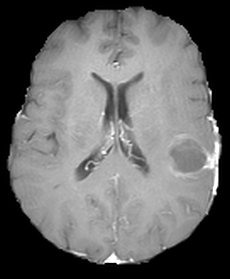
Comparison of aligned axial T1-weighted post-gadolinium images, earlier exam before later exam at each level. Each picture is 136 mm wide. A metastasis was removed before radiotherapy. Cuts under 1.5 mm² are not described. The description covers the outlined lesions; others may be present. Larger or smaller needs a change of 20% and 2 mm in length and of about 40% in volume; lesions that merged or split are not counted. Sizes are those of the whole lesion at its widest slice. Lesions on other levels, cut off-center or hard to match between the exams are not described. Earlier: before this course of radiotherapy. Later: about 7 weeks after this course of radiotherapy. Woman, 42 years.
Level 1, earlier: enhancing tissue at the operated site in the left cerebral hemisphere, 32 mm, faint.
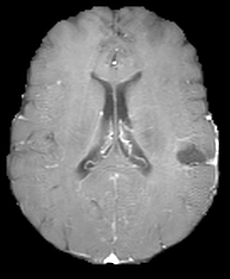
Level 1, later: the enhancing tissue at the site of surgery in the left cerebral hemisphere has shrunk from 32 to 22 mm.
Findings: Among the lesions described: one smaller.
Impression: Smaller lesion in the left cerebral hemisphere.